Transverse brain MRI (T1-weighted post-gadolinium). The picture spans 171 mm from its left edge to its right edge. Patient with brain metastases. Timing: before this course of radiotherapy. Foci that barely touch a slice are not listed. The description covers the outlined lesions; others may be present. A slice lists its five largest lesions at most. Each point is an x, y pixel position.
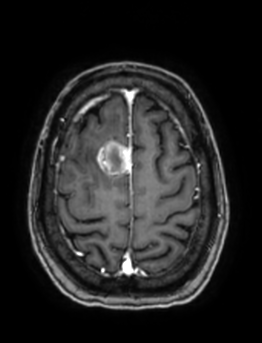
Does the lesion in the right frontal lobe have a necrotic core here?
Yes, a necrotic core is outlined in it.
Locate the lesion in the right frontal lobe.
(113, 158).